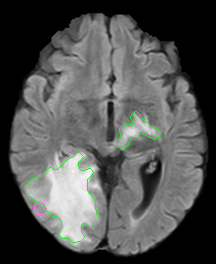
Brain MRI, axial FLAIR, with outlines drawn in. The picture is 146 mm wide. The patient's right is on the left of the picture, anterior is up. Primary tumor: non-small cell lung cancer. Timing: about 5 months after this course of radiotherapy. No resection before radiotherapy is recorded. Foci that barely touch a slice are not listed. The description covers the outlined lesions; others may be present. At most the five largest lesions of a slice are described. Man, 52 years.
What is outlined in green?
Edema, covering 18.3 cm² of this slice.
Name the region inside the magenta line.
In the right temporo-occipital region there is a metastasis, 9 × 8 mm.